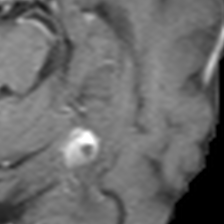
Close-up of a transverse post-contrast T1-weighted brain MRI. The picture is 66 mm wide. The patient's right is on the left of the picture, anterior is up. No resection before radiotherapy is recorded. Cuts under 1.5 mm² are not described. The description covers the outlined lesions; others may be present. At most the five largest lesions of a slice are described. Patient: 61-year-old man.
- Near the tentorium on the left there is a metastatic lesion, 14 × 12 mm. Its center does not enhance, in keeping with necrosis.